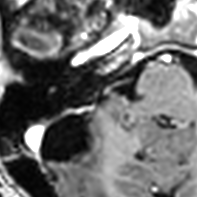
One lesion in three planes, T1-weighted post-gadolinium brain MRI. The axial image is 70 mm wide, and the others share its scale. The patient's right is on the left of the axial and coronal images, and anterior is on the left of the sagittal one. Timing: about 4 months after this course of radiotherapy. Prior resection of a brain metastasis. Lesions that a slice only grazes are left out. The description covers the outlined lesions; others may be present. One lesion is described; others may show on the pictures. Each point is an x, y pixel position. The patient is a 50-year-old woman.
Axial: 13 mm long and up to 3 mm thick, faint, (93, 152).
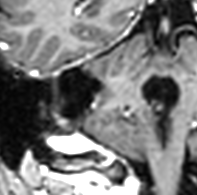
Coronal: 5 × 3 mm, (97, 99).
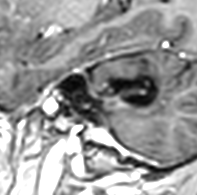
Sagittal: 15 mm from end to end in two parts, parts at (116, 100) and (135, 110).
- The images show enhancing tissue at the site of surgery over the right cerebellar hemisphere.
- It extends over 13 mm in the axial plane and 6 mm in height; volume 0.07 mL.